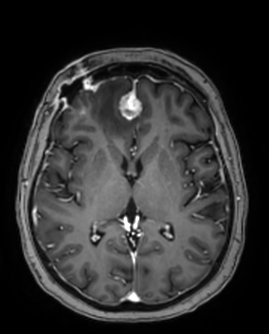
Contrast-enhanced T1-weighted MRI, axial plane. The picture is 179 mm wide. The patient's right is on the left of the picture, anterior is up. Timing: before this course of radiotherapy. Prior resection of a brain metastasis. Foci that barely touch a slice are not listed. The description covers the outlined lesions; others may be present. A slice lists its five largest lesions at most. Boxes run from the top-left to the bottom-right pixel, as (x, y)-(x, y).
There is an enhancing metastasis in the paramedian frontal region, measuring 20 × 17 mm. It is partly non-enhancing, probably from necrosis. Position: box (118, 90)-(143, 120).